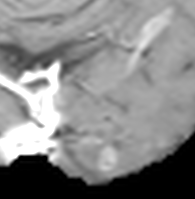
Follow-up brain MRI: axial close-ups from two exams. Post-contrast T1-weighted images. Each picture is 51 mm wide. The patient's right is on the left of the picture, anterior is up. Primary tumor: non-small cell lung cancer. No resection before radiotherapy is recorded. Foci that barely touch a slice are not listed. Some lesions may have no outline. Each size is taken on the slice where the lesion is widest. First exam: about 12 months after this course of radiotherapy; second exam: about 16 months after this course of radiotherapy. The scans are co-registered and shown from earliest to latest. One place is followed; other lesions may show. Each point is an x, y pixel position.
First exam: 7 × 5 mm, 0.14 mL, (109, 156).
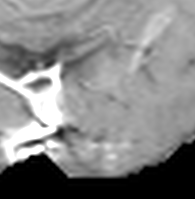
Second exam: 5 × 4 mm, 0.06 mL in two parts, faint, (108, 162).
Findings: The images follow a lesion in the left occipital lobe. On the second exam, it has a volume of 0.06 mL, previously 0.14 mL.